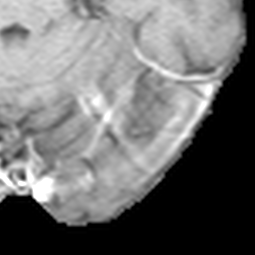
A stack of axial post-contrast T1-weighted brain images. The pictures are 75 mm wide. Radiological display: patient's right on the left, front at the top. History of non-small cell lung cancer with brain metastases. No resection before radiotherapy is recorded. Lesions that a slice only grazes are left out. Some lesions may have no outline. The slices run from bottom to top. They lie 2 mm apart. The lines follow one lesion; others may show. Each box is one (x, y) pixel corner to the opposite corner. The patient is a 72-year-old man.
Slice 1: the lesion has no outline here.
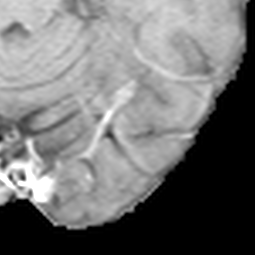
Slice 2: 4 mm, faint, box (67, 209) to (80, 223).
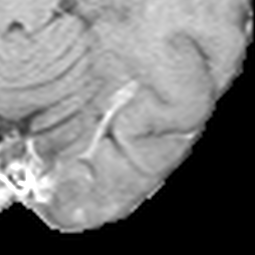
Slice 3: 6 × 5 mm, faint, box (70, 206) to (87, 226).
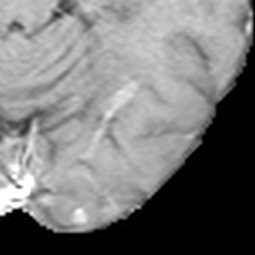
Slice 4: 6 × 5 mm, box (70, 209) to (90, 226).
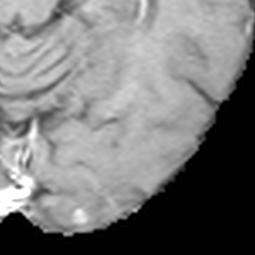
Slice 5: 5 × 5 mm, box (70, 209) to (87, 226).
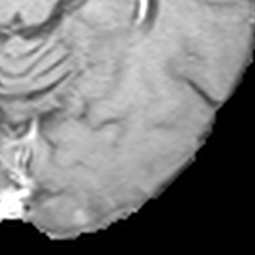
Slice 6: 6 × 5 mm, faint, box (70, 209) to (90, 226).
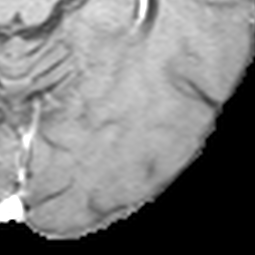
Slice 7: the lesion has no outline here.
{"lesion": "enhancing nodule in the left occipital region", "size": "6 × 5 mm axial, 10 mm high, 0.20 mL"}